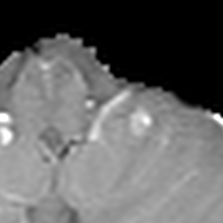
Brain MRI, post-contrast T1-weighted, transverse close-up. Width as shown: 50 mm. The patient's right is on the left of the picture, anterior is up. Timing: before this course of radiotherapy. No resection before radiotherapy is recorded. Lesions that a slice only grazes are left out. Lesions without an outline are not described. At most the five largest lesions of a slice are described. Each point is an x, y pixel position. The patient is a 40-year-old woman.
There is a faint lesion in the left cerebellar hemisphere, measuring 7 × 6 mm. Position: (139, 121).